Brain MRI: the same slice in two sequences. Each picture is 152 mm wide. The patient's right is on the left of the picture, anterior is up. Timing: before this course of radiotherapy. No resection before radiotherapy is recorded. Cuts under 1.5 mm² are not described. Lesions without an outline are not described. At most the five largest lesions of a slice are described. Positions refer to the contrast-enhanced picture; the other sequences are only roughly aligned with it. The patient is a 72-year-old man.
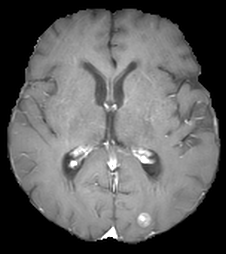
Post-contrast T1-weighted image.
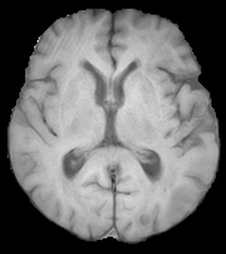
Pre-contrast T1-weighted image.
In the left parieto-occipital region there is a metastasis, 12 × 10 mm.